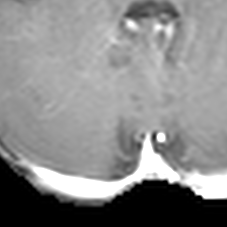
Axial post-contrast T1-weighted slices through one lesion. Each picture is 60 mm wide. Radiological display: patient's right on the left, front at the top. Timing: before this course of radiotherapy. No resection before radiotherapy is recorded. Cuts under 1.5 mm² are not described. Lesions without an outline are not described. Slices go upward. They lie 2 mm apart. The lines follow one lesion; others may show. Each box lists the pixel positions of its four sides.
Slice 1: the lesion has no outline here.
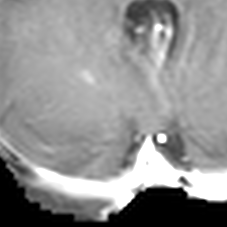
Slice 2: 5 mm, faint, box left=81, top=70, right=97, bottom=86.
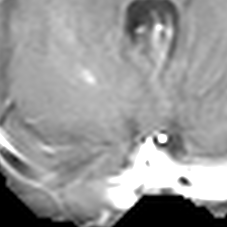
Slice 3: 5 mm, box left=81, top=70, right=97, bottom=86.
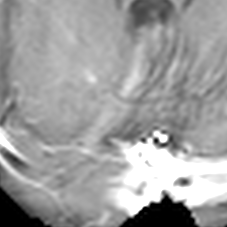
Slice 4: 4 mm, faint, box left=85, top=70, right=97, bottom=86.
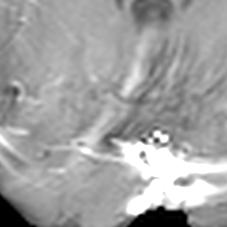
Slice 5: 2 mm, faint, box left=89, top=74, right=97, bottom=81.
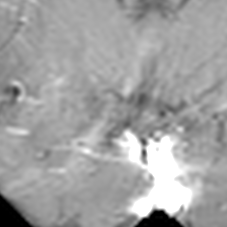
Slice 6: 2 mm, faint, box left=89, top=75, right=95, bottom=82.
- The images show a metastasis in the right cerebellar hemisphere.
- It measures 5 mm in the axial plane and 10 mm in total height, with a volume of 0.09 mL.